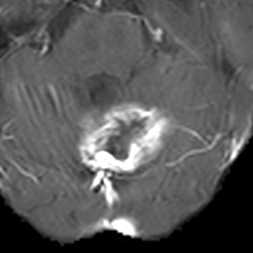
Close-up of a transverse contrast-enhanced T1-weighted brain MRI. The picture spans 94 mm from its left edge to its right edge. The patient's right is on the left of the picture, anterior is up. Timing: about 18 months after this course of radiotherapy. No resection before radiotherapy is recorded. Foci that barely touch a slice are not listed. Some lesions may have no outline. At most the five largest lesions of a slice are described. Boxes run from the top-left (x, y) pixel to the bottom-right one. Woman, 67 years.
- On both sides of the midline there is an enhancing mass, 39 × 27 mm. A necrotic, non-enhancing core lies within it. In the picture: box (74, 101) to (171, 174).